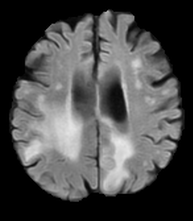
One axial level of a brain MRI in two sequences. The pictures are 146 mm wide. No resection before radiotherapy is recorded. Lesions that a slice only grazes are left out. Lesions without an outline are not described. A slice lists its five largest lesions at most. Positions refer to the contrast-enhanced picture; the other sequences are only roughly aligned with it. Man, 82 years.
T2 FLAIR image.
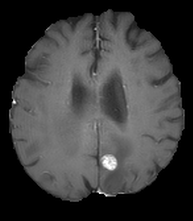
Post-contrast T1-weighted image.
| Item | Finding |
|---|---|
| Lesion 1 | enhancing lesion in the left parietal lobe, 15 × 14 mm, edema 30 × 15 mm |